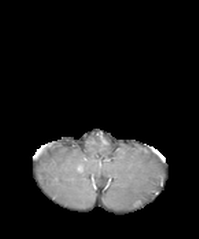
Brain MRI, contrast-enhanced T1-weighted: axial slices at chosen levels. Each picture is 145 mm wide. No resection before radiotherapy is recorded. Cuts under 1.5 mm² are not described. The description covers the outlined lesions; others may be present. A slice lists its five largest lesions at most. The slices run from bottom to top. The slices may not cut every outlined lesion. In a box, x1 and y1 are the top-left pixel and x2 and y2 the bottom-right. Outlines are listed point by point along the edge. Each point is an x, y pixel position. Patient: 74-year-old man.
Slice 1: Poorly enhancing lesion in the right cerebellar hemisphere, 9 × 6 mm, box x1=76 y1=163 x2=85 y2=174; faint lesion in the left cerebellar hemisphere, 7 × 5 mm, box x1=133 y1=200 x2=141 y2=207.
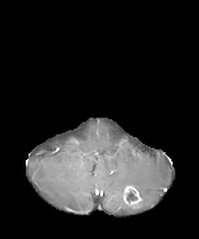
Slice 2: Metastasis in the left cerebellar hemisphere, 20 × 14 mm.
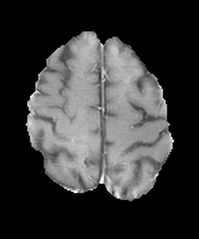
Slice 3: Faint lesion in the right frontoparietal region, 4 mm, box x1=83 y1=145 x2=88 y2=150.
{"metastases": "3, total 2.6 mL", "largest by volume": "20 × 14 mm in the left cerebellar hemisphere", "compartments": "1 supratentorial, 2 infratentorial"}